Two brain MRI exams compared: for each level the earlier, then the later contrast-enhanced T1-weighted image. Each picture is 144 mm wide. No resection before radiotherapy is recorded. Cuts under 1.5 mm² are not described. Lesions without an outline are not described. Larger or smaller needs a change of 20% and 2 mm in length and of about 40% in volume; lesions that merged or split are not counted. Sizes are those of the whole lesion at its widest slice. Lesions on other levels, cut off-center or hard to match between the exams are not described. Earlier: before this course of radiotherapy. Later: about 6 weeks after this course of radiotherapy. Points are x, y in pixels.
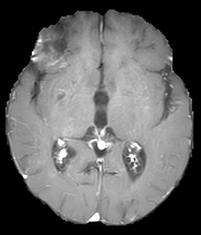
Level 1, earlier: lesion in the right frontal lobe, 44 mm, faint, (54, 43).
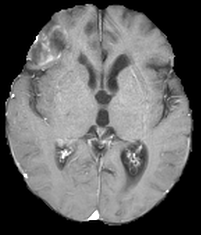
Level 1, later: the lesion in the right frontal lobe measures 40 mm, previously 44 mm (volume 14 to 13 mL), (52, 40).
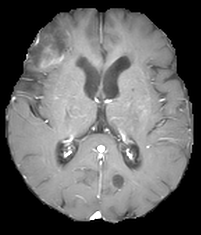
Level 2, earlier: lesion in the right frontal lobe, 44 mm, faint, (53, 43); lesion in the left parieto-occipital region, 14 mm, faint, (117, 181).
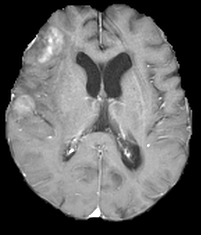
Level 2, later: the lesion in the right frontal lobe measures 40 mm against 44 mm before (volume 14 to 13 mL), (48, 43); the lesion in the left parieto-occipital region is smaller: 11 mm, previously 14 mm, (117, 179).
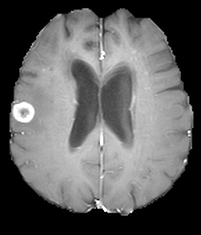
Level 3, earlier: lesion in the right frontoparietal region, 18 mm, (23, 111).
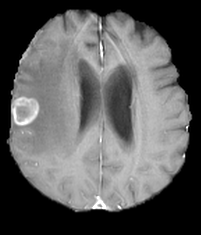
Level 3, later: the lesion in the right frontoparietal region has grown from 18 to 25 mm (volume 2.8 to 7.3 mL), (25, 109).
Outlined metastases on the whole exam: three earlier, three now. Their volume is 21 mL, previously 18 mL. Among the lesions described: one larger and one smaller.